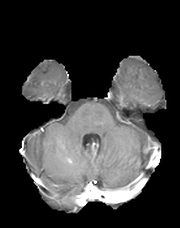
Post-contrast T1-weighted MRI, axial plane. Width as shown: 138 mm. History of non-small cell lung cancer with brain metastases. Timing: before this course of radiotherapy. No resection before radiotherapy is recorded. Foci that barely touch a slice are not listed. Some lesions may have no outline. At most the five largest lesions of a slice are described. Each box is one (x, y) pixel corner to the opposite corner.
There is an enhancing nodule in the right cerebellar hemisphere, measuring 5 mm. Position: box (67, 158) to (73, 164).